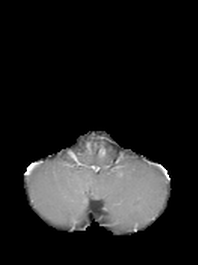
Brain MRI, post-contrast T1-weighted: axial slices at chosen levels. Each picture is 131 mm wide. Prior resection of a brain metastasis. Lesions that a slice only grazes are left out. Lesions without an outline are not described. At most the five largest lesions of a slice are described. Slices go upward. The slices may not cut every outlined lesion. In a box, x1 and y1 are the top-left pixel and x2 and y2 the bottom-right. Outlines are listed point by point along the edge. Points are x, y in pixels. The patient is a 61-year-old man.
Slice 1: Lesion in the cerebellum near the midline, 4 mm, box x1=102 y1=207 x2=108 y2=211.
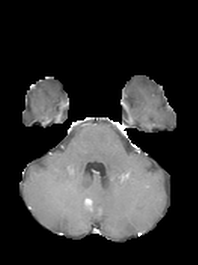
Slice 2: Metastasis in the right medial cerebellum, 10 × 8 mm, box x1=83 y1=198 x2=93 y2=211.
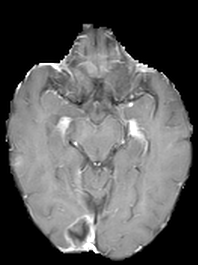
Slice 3: Enhancing tissue at the site of surgery in the right occipital lobe, 26 × 18 mm, box x1=63 y1=214 x2=94 y2=250.
- Two metastases are outlined on this exam, with a total volume of 0.36 mL.
- The largest by volume lies in the right medial cerebellum and measures 10 × 8 mm.
- Outlined tissue at the operated site in the right occipital lobe measures 27 × 18 mm.